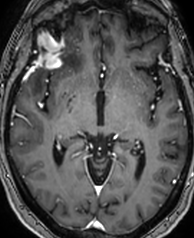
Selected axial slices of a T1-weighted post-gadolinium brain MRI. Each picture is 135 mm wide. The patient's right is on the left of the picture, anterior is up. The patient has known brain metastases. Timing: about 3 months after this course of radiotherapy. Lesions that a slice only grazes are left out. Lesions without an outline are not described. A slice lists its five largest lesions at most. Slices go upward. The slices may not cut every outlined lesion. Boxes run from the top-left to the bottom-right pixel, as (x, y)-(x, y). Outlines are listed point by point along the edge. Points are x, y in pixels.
Slice 1: Enhancing metastasis in the right frontotemporal region, 29 × 23 mm, box (38, 31)-(65, 70).
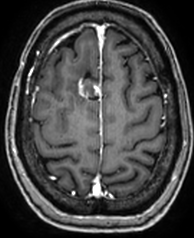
Slice 2: Enhancing mass in the right frontal lobe, 21 × 15 mm, box (79, 77)-(101, 103).
Findings: Two metastases are outlined on this exam, with a total volume of 5.4 mL. The largest by volume lies in the right frontotemporal region and measures 29 × 23 mm.
Impression: Multiple brain metastases.